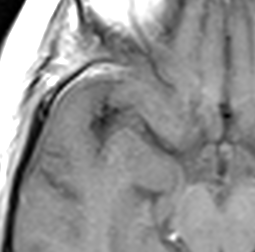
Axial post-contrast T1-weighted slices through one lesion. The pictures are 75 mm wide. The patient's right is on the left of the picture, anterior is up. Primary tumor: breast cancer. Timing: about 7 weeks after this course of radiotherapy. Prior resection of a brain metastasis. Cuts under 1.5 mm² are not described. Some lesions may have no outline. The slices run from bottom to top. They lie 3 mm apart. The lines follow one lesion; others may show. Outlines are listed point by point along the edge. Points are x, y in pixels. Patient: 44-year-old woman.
Slice 1: the lesion has no outline here.
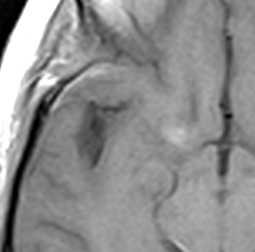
Slice 2: 12 × 7 mm, faint, outline 167,121 187,124 199,134 184,145 174,145 157,132.
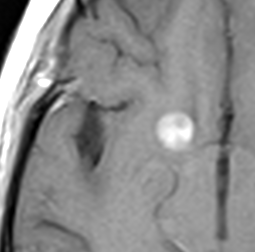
Slice 3: 13 × 12 mm, outline 166,110 188,110 197,120 196,138 180,153 164,151 154,137.
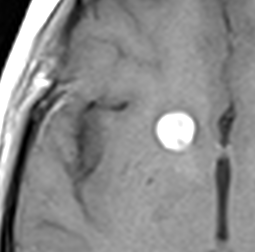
Slice 4: 13 × 13 mm, outline 166,111 185,111 196,123 196,139 183,152 171,152 155,140 155,126.
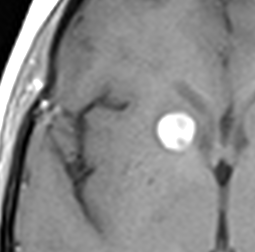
Slice 5: 13 × 12 mm, outline 166,110 185,110 197,123 197,136 183,153 164,151 154,137.
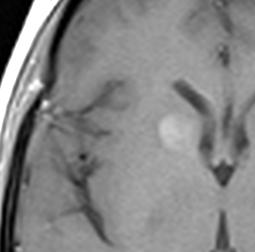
Slice 6: 14 × 12 mm, faint, outline 167,114 192,122 196,149 191,155 163,148 156,142 155,126.
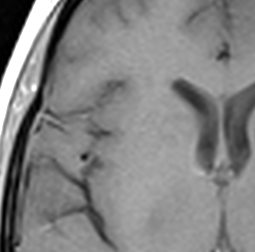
Slice 7: the lesion has no outline here.
- The images show a metastatic lesion in the right cerebral hemisphere.
- Overall size: 14 × 12 mm axially, 16 mm craniocaudally; volume 1.4 mL.